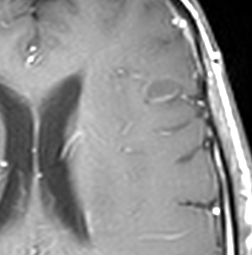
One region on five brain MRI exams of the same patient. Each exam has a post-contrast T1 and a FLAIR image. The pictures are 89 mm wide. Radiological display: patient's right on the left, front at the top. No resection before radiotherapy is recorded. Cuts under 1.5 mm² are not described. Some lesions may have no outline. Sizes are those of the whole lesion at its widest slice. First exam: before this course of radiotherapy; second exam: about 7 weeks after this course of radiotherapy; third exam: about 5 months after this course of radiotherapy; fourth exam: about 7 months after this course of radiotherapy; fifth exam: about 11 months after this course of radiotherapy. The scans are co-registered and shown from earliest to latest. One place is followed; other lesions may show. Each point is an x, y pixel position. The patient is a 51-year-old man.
First exam: 12 × 3 mm, 0.10 mL, faint, (158, 99).
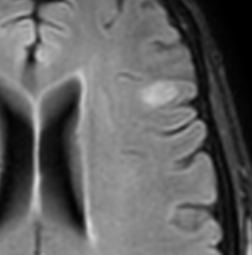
First exam, FLAIR: edema 15 × 10 mm at this level, 1.2 mL in all.
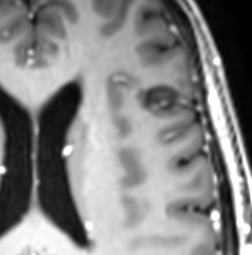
Second exam: 7 × 3 mm, 0.07 mL, faint, (163, 103).
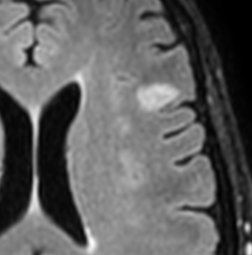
Second exam, FLAIR: edema 16 × 10 mm at this level, 1.1 mL in all.
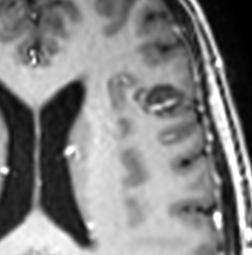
Third exam: 10 × 4 mm, 0.14 mL, (163, 107).
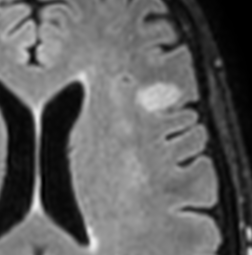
Third exam, FLAIR: edema 17 × 11 mm at this level, 1.1 mL in all.
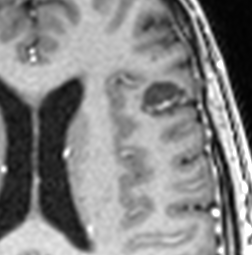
Fourth exam: 13 × 10 mm, 0.61 mL, faint, (157, 99).
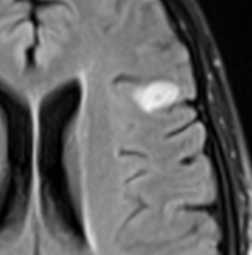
Fourth exam, FLAIR: edema 13 × 8 mm at this level, 1.5 mL in all.
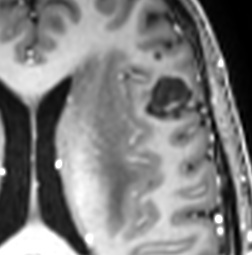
Fifth exam: 15 × 11 mm, 0.61 mL, faint, (166, 97).
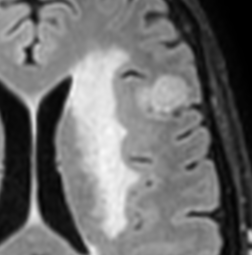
Fifth exam, FLAIR: edema 20 × 15 mm at this level, 6.6 mL in all.
A lesion in the left frontal lobe is followed. On the second exam, it measures 7 mm, previously 12 mm (volume 0.10 to 0.07 mL). On the third exam, it increased from 7 to 10 mm (volume 0.07 to 0.14 mL). On the fourth exam, it is larger: 13 mm, previously 10 mm (volume 0.14 to 0.61 mL). On the fifth exam, it measures 15 mm, previously 13 mm (volume 0.61 to 0.61 mL). Over the same time the edema increased from 1.2 to 6.6 mL.